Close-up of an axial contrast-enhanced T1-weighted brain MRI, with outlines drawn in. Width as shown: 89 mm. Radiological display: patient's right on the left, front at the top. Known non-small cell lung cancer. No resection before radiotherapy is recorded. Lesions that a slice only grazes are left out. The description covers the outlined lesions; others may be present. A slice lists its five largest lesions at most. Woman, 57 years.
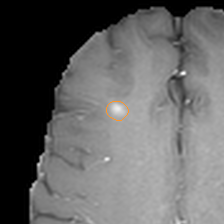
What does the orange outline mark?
In the right frontal lobe there is an enhancing nodule, 9 × 7 mm.